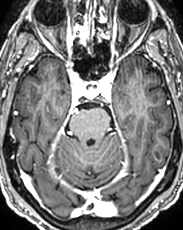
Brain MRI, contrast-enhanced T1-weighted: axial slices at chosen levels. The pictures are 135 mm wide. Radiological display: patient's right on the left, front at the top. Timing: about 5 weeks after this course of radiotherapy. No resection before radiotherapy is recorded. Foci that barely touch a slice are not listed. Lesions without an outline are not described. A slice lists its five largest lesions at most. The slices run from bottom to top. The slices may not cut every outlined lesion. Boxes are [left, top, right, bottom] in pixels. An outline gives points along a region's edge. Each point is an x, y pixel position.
Slice 1: Ring-enhancing metastasis in the left temporal lobe, 11 × 7 mm, (157, 155).
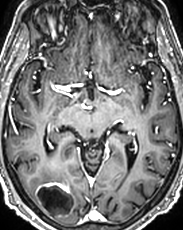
Slice 2: Ring-enhancing metastasis in the right parieto-occipital region, 32 × 27 mm, (55, 198).
Number of metastases: two; total tumor volume 11 mL. The largest by volume lies in the right parieto-occipital region and measures 32 × 27 mm.